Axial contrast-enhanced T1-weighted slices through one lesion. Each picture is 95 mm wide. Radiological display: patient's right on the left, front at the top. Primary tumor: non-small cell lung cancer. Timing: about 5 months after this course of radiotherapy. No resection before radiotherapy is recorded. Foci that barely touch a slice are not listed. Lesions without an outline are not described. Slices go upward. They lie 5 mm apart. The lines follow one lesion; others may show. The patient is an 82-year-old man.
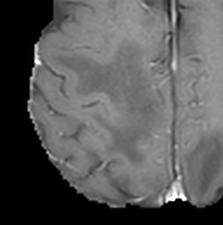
Slice 1: the lesion has no outline here.
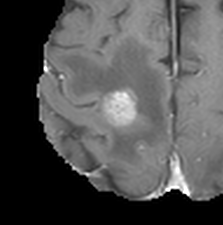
Slice 2: 18 × 16 mm.
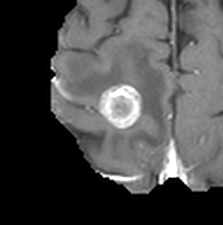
Slice 3: 20 × 19 mm, with a necrotic core.
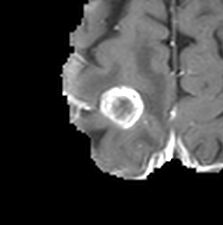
Slice 4: 21 × 19 mm, with a necrotic core.
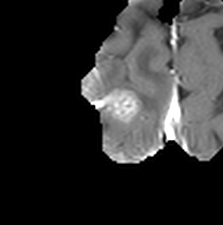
Slice 5: 18 × 14 mm.
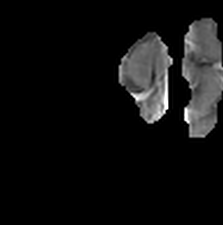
Slice 6: the lesion has no outline here.
Findings: There is an enhancing mass in the right frontoparietal region. Overall size: 21 × 19 mm axially, 23 mm craniocaudally; volume 4.6 mL. The non-enhancing core makes up 11% of its volume.